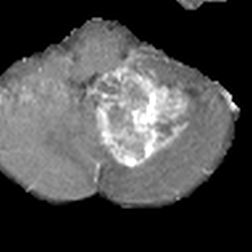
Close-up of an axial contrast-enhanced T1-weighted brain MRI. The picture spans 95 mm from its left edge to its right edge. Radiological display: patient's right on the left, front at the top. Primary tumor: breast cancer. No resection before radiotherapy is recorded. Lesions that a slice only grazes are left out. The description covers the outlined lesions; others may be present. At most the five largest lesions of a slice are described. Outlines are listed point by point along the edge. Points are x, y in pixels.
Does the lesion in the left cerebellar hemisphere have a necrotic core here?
Yes, a necrotic core is outlined in it.
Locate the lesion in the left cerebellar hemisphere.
Outline 126,65 153,72 161,85 178,89 191,115 170,145 133,169 102,146 88,92 108,71.